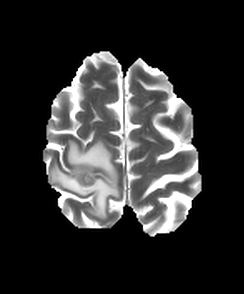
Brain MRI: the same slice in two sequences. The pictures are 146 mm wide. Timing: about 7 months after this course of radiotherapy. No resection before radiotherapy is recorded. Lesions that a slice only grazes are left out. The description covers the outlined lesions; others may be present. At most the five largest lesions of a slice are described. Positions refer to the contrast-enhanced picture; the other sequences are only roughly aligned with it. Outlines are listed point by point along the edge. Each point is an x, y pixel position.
T2-weighted image.
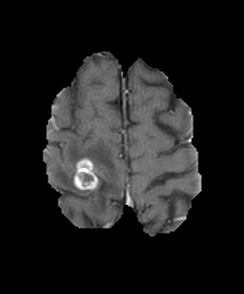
Post-contrast T1-weighted image.
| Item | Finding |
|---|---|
| Lesion 1 | enhancing metastasis in the right frontoparietal region, 21 × 16 mm, edema 18 × 14 mm beside it; outline (84, 158) (93, 160) (95, 170) (100, 179) (98, 186) (92, 192) (77, 189) (73, 180) (76, 174) (76, 163) |